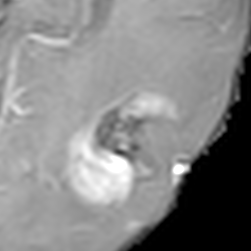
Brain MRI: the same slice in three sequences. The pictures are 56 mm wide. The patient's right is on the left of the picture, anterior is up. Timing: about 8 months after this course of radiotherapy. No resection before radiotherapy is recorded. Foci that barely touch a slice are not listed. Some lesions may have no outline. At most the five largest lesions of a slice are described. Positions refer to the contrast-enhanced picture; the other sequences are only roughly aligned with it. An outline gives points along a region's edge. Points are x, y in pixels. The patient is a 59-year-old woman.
Contrast-enhanced T1-weighted image.
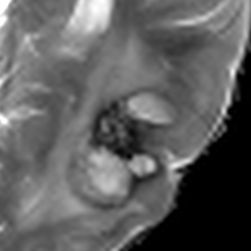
T2-weighted image.
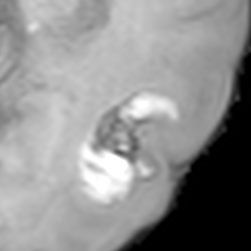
Unenhanced T1-weighted image.
{"lesion 1": "poorly enhancing lesion in the left cerebral hemisphere, 24 × 7 mm, edema 23 × 14 mm beside it; outline 119,94 126,96 125,103 85,134 79,151 79,183 70,185 65,179 65,149 70,134 94,109"}